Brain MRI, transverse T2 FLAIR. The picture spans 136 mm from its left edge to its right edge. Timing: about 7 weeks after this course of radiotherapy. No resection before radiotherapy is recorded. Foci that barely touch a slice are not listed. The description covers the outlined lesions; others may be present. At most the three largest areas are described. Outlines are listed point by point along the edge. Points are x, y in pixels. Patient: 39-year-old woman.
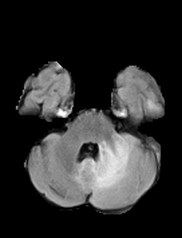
- Edema of 59 × 43 mm is seen at this level, with no outlined lesion in it. Extent of the bright signal: outline 116,135 131,135 137,140 143,163 138,164 122,195 97,207 90,201 92,193 82,191 74,176 78,164 86,158 98,159 101,141 111,145.